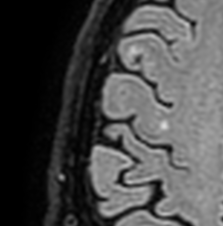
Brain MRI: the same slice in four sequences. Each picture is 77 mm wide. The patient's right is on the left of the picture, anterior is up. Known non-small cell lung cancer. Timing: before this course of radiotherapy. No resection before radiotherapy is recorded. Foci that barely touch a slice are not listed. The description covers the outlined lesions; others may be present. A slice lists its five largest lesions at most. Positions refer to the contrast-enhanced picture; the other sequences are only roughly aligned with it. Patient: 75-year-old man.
T2 FLAIR image.
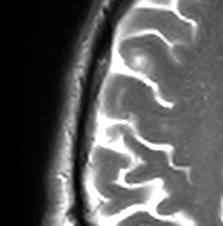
T2-weighted image.
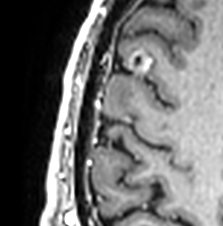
Contrast-enhanced T1-weighted image.
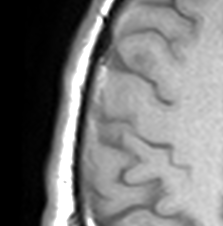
Unenhanced T1-weighted image.
There is an enhancing metastasis in the right frontal lobe, measuring 10 × 10 mm. A small part of it does not enhance. There is no edema around it at this level.